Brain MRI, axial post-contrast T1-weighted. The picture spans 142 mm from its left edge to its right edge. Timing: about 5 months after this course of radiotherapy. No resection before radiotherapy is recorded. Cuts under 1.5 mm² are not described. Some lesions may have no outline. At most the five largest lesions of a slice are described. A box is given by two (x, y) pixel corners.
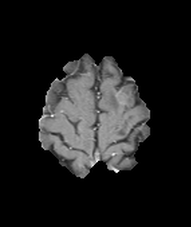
- There is a faint lesion in the left frontal lobe, measuring 12 × 9 mm. Position: box (116, 91)-(129, 105).